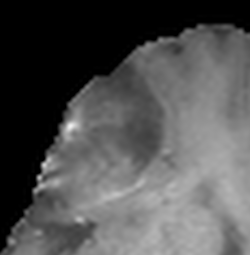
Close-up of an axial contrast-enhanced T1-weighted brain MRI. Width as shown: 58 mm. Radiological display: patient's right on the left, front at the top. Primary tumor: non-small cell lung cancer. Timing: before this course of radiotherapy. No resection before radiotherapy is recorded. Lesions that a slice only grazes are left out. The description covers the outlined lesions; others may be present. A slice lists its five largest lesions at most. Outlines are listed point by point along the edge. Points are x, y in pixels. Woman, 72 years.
Findings: There is a faint lesion in the right frontal lobe, measuring 39 × 26 mm. In the picture: outline 125,63 144,68 170,107 171,151 139,192 69,218 46,191 50,155 77,93.
Impression: Lesion in the right frontal lobe.